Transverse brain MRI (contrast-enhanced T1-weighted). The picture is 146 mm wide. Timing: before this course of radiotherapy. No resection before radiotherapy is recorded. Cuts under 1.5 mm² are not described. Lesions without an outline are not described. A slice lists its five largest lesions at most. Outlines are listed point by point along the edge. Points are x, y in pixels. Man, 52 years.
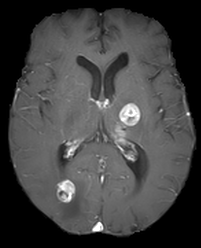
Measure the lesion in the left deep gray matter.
About 19 × 18 mm.
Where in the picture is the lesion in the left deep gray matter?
Outline 126,103 136,103 143,112 143,120 135,128 126,127 117,117.